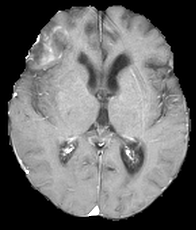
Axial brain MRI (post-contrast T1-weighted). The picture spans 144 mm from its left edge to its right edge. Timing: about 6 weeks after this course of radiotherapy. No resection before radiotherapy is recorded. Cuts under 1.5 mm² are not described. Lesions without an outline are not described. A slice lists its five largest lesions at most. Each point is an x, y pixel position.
- In the right frontal lobe there is a lesion, 38 × 23 mm. Position: (50, 44).